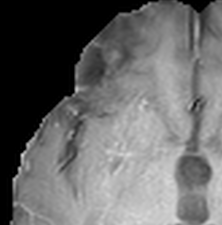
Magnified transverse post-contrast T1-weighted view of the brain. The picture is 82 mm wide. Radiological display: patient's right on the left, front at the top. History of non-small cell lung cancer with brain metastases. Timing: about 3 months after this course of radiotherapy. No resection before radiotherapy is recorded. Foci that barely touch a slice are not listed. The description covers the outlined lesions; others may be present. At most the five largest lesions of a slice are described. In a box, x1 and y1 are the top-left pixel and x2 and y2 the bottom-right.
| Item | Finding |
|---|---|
| Lesion 1 | thin, surface-based enhancing metastasis over the right frontal region, 21 × 14 mm; box x1=75 y1=42 x2=121 y2=91 |